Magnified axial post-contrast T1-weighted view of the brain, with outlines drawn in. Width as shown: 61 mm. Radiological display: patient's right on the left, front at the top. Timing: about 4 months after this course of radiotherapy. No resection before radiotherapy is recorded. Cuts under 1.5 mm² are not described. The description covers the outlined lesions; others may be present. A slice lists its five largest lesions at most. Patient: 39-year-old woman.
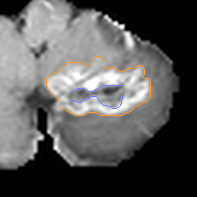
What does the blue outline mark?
The necrotic core, 17 × 9 mm.
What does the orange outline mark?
An enhancing metastasis, 32 × 19 mm, lies in the left cerebellar hemisphere. Its center does not enhance, in keeping with necrosis.